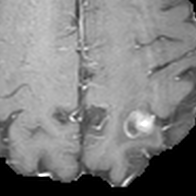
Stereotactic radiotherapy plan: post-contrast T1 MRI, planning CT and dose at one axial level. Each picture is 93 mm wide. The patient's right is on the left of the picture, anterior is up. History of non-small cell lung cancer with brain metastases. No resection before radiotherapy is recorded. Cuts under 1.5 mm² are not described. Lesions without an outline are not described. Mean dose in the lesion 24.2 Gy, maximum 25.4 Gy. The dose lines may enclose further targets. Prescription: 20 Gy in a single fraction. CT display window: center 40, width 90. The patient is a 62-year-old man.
An enhancing lesion in the left parietal lobe measures 18 × 14 mm. Its center does not enhance, in keeping with necrosis.
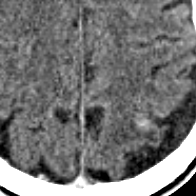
Planning CT at the same level.
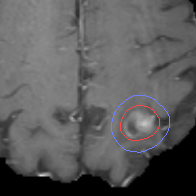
MRI with isodose lines: the red line is the prescription dose and the blue line half of it.
Findings: On this slice all or nearly all of the lesion lies inside the prescription line. The prescription dose covers 97% of the lesion's volume. The half-dose line encloses 28 × 27 mm on this slice.